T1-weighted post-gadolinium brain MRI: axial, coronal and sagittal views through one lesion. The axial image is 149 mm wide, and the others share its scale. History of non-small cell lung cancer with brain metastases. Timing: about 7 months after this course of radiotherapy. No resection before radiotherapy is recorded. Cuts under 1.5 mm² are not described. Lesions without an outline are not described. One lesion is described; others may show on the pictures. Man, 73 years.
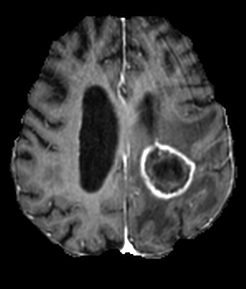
Axial: 37 × 33 mm.
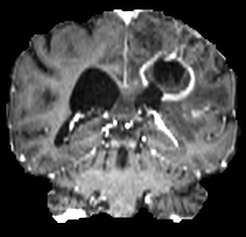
Coronal: 36 × 36 mm.
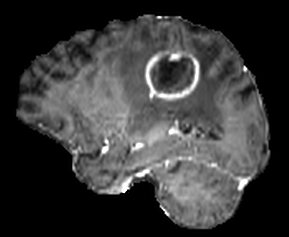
Sagittal: 37 × 33 mm.
There is a ring-enhancing metastasis in the left frontoparietal region. It measures 37 × 33 mm in the axial plane and 35 mm in total height, with a volume of 17 mL. About 40% of the lesion is necrotic.